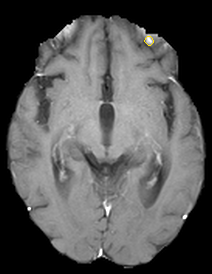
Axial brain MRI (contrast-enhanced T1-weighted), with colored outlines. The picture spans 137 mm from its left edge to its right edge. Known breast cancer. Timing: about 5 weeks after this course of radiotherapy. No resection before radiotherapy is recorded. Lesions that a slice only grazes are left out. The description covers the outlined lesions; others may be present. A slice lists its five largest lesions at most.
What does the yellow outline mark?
A metastasis at the surface of the left frontal lobe measures 6 × 5 mm.